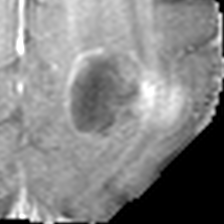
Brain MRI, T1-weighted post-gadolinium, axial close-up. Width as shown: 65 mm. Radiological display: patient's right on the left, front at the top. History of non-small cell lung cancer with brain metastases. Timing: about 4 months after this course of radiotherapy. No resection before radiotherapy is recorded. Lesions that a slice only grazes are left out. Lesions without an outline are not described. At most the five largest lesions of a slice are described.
Findings: There is a ring-enhancing lesion in the left frontoparietal region, measuring 36 × 28 mm. It is partly non-enhancing, probably from necrosis.
Impression: Ring-enhancing metastasis in the left frontoparietal region.